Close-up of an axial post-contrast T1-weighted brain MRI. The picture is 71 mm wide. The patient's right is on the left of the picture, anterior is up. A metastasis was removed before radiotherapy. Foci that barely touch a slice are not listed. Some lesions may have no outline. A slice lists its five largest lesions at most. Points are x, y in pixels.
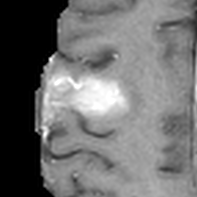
There is enhancing tissue at the site of surgery in the right frontoparietal region, measuring 31 × 20 mm. Position: (91, 93).